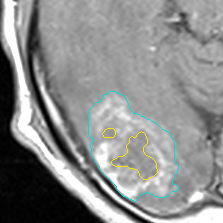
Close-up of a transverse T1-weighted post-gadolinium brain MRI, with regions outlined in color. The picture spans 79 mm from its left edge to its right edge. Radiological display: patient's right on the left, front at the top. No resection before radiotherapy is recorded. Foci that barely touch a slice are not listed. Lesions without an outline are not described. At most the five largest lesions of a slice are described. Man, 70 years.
Cyan: tumor; yellow: necrotic core.
There is an enhancing mass in the right cerebral hemisphere, measuring 43 × 28 mm. It is partly non-enhancing, probably from necrosis.